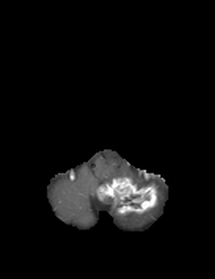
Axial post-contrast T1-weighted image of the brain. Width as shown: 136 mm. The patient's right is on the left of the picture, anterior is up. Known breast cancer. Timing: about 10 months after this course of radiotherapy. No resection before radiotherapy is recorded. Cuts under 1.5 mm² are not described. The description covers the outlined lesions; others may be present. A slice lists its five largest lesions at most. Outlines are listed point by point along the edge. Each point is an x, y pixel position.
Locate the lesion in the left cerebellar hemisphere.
Outline 123,175 132,178 139,188 157,184 160,204 140,217 134,214 117,217 113,201 101,199 96,188.
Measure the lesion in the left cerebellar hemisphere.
About 40 × 26 mm.